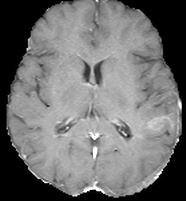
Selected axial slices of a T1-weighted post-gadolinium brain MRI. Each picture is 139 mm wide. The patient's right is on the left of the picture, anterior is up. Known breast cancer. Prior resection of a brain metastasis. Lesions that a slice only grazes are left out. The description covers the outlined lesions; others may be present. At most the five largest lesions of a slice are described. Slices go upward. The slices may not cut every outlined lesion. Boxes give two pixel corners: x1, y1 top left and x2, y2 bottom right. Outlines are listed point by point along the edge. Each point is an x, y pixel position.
Slice 1: Outlined tissue at the site of surgery in the left temporoparietal region, 18 × 8 mm, outline 160,115 168,115 169,118 157,121 153,125 152,129 149,129 147,127 147,122 154,116 159,116.
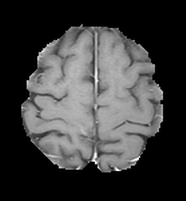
Slice 2: Poorly enhancing lesion at the surface of the right frontoparietal region, 7 × 6 mm, box x1=80 y1=125 x2=88 y2=134.
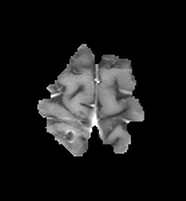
Slice 3: Faint lesion in the right frontoparietal region, 12 × 11 mm, box x1=64 y1=129 x2=79 y2=143.
- Two metastases are outlined on this exam, with a total volume of 0.58 mL.
- The largest by volume, 12 × 11 mm, is in the right frontoparietal region.
- Outlined tissue at the operated site in the left temporoparietal region measures 18 × 8 mm.